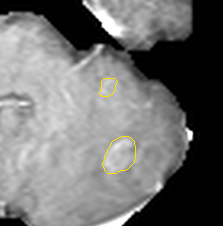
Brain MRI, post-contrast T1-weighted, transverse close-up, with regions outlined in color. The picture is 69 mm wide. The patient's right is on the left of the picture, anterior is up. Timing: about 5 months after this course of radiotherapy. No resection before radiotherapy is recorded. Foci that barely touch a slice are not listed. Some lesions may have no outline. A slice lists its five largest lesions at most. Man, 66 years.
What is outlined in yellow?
A lesion in the left posterior fossa measures 7 × 5 mm. Its enhancement is faint at this level. In the left cerebellar hemisphere there is a lesion, 13 × 9 mm. It is faint on this slice.